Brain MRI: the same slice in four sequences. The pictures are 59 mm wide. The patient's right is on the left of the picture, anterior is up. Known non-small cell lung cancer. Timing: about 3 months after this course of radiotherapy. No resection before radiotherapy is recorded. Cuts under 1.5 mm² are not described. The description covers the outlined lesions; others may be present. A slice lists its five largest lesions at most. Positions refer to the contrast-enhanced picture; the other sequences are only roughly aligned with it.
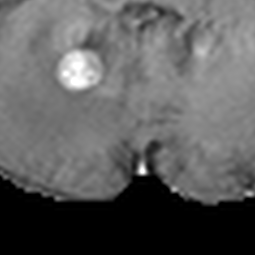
Contrast-enhanced T1-weighted image.
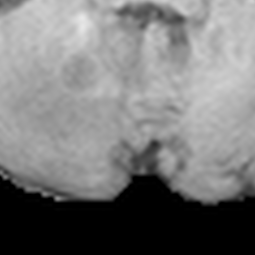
Unenhanced T1-weighted image.
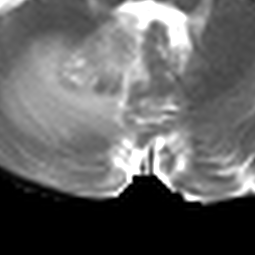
T2-weighted image.
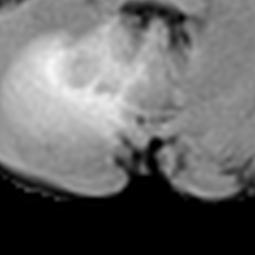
T2 FLAIR image.
Findings: An enhancing lesion in the right cerebellar hemisphere measures 13 × 11 mm. Surrounding edema measures 34 × 31 mm on this slice.
Impression: Metastasis in the right cerebellar hemisphere.